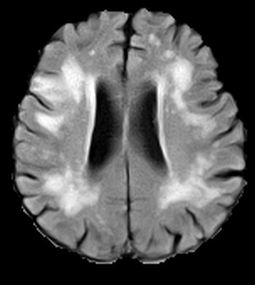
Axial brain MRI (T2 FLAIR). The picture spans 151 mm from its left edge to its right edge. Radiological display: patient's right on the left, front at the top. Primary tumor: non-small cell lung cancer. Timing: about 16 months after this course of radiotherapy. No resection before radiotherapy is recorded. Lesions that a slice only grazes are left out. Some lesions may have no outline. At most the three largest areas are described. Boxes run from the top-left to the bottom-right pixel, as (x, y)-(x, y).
{"edema 1": "13 × 8 mm in the right frontal lobe; box (31, 87)-(52, 101)"}